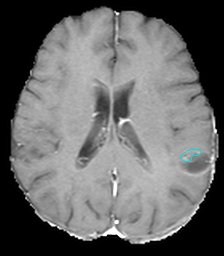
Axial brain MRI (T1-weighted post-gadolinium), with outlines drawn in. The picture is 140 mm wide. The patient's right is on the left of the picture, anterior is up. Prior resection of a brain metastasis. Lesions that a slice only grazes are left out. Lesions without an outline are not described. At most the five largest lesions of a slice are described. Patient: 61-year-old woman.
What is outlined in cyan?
There is outlined tissue at the site of surgery in the left temporoparietal region, measuring 12 × 6 mm. It barely stands out from the surrounding brain here.